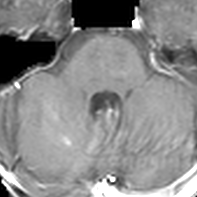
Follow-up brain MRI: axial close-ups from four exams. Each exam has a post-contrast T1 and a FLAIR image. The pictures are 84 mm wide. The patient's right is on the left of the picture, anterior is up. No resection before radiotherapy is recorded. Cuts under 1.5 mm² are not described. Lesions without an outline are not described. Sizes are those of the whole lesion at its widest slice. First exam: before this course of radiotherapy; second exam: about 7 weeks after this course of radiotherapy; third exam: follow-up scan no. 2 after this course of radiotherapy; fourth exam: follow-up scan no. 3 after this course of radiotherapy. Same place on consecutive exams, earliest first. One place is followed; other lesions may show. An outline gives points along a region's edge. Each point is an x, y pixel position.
First exam: 5 × 4 mm, 0.09 mL, faint, outline 63,136 71,139 72,145 70,148 62,143.
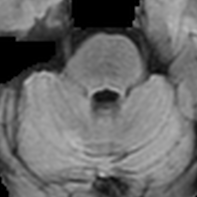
First exam, FLAIR: edema 15 × 8 mm at this level, 0.25 mL in all.
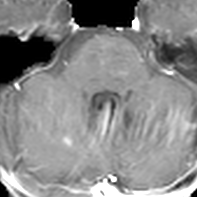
Second exam: 6 × 4 mm, 0.12 mL, outline 65,135 73,136 74,144 72,146 67,146 63,142 62,139.
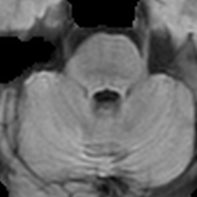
Second exam, FLAIR: edema 10 × 5 mm at this level, 0.33 mL in all.
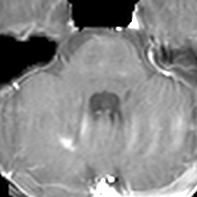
Third exam: 10 × 5 mm, 0.23 mL, outline 58,135 71,137 74,140 76,151 74,153 65,151 58,144.
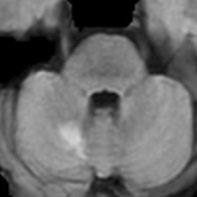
Third exam, FLAIR: edema 16 × 8 mm at this level, 0.51 mL in all.
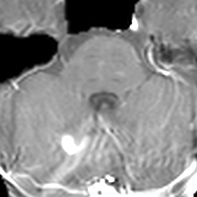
Fourth exam: 10 × 7 mm, 0.49 mL, outline 63,135 71,135 74,138 77,151 71,156 60,148 60,138.
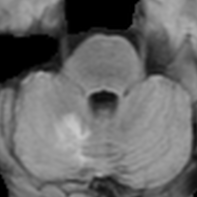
Fourth exam, FLAIR: edema 23 × 15 mm at this level, 3.1 mL in all.
A lesion in the right cerebellar hemisphere is followed. On the second exam, it measures 6 mm, previously 5 mm (volume 0.09 to 0.12 mL). On the third exam, it increased from 6 to 10 mm (volume 0.12 to 0.23 mL). On the fourth exam, it measures 10 mm, previously 10 mm (volume 0.23 to 0.49 mL). Over the same time the edema increased from 0.25 to 3.1 mL.